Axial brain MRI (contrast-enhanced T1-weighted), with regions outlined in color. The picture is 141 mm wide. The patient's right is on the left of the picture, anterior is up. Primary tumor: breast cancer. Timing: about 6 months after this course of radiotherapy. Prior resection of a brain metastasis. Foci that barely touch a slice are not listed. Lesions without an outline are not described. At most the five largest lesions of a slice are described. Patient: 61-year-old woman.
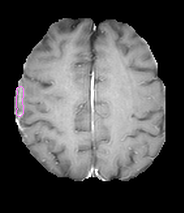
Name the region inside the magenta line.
There is outlined tissue at the site of surgery over the right frontoparietal region, measuring 22 × 6 mm. It is faint on this slice.